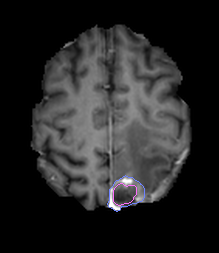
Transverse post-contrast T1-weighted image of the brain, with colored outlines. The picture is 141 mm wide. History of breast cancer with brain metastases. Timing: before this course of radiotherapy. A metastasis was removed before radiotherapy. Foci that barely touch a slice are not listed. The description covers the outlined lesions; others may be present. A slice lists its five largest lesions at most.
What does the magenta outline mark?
The non-enhancing core, 17 × 14 mm.
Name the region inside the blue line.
In the left parieto-occipital region there is enhancing tissue at the operated site, 26 × 19 mm. Its center does not enhance.